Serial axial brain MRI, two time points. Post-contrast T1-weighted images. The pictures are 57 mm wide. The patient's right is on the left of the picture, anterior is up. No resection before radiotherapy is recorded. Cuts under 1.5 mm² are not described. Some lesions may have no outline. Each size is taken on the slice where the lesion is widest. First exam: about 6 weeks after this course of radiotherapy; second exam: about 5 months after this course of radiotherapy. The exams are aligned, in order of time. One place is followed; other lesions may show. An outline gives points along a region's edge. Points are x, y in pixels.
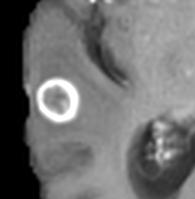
First exam: 15 × 13 mm, 1.9 mL, outline 52,77 70,81 81,93 81,106 69,122 52,122 36,106 37,88.
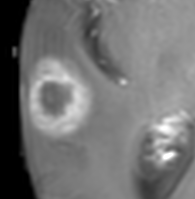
Second exam: 26 × 21 mm, 4.0 mL, outline 42,52 66,56 95,95 80,131 65,140 44,136 21,108 25,69.
Findings: A lesion in the right temporal lobe is followed. On the second exam, it has grown from 15 to 26 mm.
Impression: Larger lesion in the right temporal lobe.